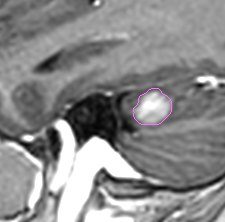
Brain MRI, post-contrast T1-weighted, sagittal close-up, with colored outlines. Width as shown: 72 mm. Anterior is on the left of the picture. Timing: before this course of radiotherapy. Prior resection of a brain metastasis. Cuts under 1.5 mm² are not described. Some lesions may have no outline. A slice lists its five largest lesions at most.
Magenta: tumor.
- There is enhancing tissue at the site of surgery in the right cerebellar hemisphere, measuring 13 × 11 mm.